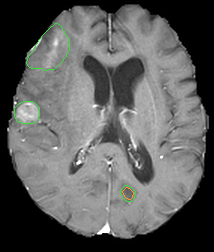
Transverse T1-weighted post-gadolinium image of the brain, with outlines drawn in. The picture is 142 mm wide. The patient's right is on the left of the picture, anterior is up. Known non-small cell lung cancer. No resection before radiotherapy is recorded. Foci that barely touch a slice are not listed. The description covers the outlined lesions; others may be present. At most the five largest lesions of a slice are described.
Green: tumor; orange: necrotic core.
Findings: An enhancing mass, 17 × 15 mm, lies in the right frontoparietal region. A faint lesion in the right frontal lobe measures 34 × 21 mm. A lesion in the left parieto-occipital region measures 11 × 9 mm.